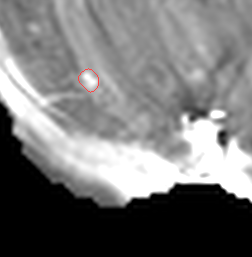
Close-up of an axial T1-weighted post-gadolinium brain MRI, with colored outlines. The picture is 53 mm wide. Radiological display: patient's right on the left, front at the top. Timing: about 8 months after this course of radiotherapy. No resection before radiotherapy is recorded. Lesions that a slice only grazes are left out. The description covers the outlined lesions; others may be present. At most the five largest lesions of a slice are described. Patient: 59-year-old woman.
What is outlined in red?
A metastasis, 5 mm, lies near the tentorium on the right.